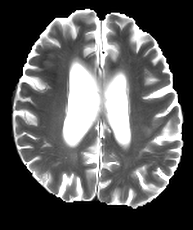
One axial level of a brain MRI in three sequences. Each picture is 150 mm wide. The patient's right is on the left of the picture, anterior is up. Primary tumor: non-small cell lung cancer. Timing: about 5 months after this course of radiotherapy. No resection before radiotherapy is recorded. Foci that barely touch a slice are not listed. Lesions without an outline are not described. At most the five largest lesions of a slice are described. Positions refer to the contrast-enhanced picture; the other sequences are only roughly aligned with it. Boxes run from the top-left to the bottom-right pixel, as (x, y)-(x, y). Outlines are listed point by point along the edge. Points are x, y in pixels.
T2-weighted image.
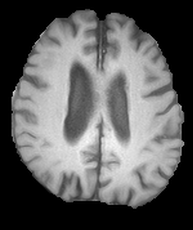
Unenhanced T1-weighted image.
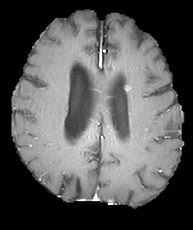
Contrast-enhanced T1-weighted image.
Findings: An enhancing nodule, 6 × 6 mm, lies in the left frontal lobe. In the picture: outline (126, 85) (130, 85) (131, 86) (131, 87) (132, 89) (131, 90) (131, 91) (130, 91) (129, 92) (126, 92) (125, 91) (124, 87). A poorly enhancing lesion in the left frontoparietal region measures 4 mm. Bright T2/FLAIR signal (edema or treatment change) of 8 × 7 mm surrounds it. Position: box (144, 128)-(148, 132).
Impression: Multiple brain metastases.